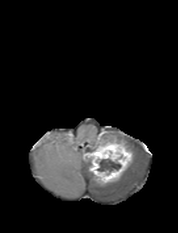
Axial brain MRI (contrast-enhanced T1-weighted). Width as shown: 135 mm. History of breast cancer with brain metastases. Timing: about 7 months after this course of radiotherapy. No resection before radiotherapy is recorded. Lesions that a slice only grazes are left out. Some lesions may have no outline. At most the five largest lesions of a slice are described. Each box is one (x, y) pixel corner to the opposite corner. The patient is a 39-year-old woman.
A metastasis, 39 × 37 mm, lies in the left cerebellar hemisphere. It has a non-enhancing center. In the picture: box (83, 137) to (134, 185).